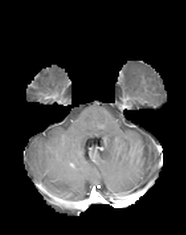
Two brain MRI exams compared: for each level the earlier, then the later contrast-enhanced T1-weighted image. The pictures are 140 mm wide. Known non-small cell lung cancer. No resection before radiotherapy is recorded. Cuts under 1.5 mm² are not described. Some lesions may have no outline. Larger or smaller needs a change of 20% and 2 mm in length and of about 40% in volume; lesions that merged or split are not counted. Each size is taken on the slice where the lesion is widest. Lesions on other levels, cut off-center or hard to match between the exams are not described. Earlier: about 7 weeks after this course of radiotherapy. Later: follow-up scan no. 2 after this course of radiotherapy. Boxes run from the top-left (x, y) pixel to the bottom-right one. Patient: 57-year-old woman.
Level 1, earlier: lesion in the right cerebellar hemisphere, 6 mm, box (69, 163) to (76, 168).
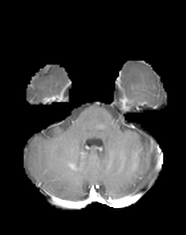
Level 1, later: the lesion in the right cerebellar hemisphere is larger: 10 mm, previously 6 mm, box (69, 163) to (76, 171).
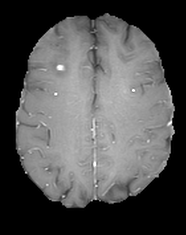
Level 2, earlier: lesion in the right frontal lobe, 9 mm, box (55, 63) to (66, 72).
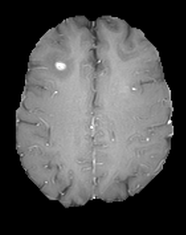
Level 2, later: the lesion in the right frontal lobe measures 10 mm, previously 9 mm (volume 0.33 to 0.54 mL), box (54, 61) to (66, 70).
Outlined metastases on the whole exam: two earlier, two now. Their volume is 0.77 mL, previously 0.45 mL. Among the lesions described: one larger.